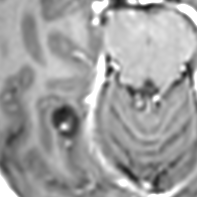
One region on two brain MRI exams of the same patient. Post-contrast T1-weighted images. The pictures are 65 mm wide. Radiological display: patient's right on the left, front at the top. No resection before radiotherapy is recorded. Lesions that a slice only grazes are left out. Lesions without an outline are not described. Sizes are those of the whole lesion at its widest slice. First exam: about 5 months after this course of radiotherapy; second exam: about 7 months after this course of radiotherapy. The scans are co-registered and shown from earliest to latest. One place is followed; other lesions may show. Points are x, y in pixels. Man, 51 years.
First exam: 6 × 4 mm, 0.03 mL, (67, 126).
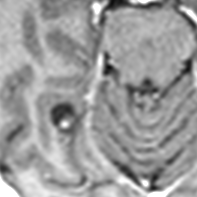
Second exam: 5 mm, 0.04 mL, (63, 124).
- The images follow a lesion near the tentorium on the right.
- On the second exam, it measures 5 mm against 6 mm before (volume 0.03 to 0.04 mL).